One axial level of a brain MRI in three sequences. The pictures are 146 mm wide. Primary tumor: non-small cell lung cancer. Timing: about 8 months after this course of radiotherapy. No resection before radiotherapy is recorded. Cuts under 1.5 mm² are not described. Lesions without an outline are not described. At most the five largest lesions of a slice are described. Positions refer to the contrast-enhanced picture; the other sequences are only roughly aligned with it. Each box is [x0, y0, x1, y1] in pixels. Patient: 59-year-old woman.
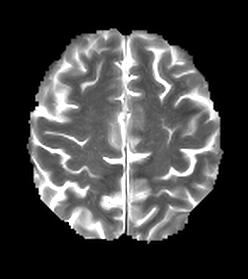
T2-weighted image.
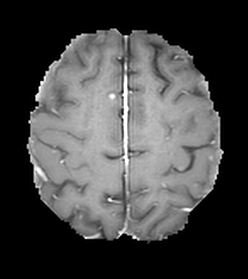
Post-contrast T1-weighted image.
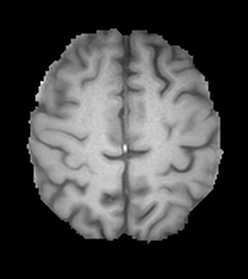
Unenhanced T1-weighted image.
Findings: A metastasis, 5 mm, lies in the right frontal lobe. Position: box [108, 93, 115, 100].
Impression: Metastasis in the right frontal lobe.